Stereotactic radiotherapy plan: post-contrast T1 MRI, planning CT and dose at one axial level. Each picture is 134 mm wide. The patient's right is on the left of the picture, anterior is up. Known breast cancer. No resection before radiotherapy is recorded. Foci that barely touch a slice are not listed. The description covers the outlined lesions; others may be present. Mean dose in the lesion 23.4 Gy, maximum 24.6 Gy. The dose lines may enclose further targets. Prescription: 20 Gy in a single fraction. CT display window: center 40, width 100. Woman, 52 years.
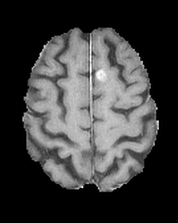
An enhancing lesion, 9 × 7 mm, lies in the left frontal lobe.
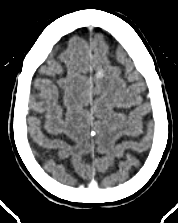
Planning CT at the same level.
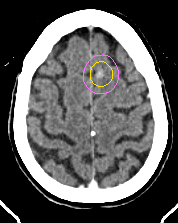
CT with isodose lines: the yellow line is the prescription dose and the magenta line half of it.
- On this slice all or nearly all of the lesion lies inside the prescription line.
- The prescription dose covers 93% of the lesion's volume.